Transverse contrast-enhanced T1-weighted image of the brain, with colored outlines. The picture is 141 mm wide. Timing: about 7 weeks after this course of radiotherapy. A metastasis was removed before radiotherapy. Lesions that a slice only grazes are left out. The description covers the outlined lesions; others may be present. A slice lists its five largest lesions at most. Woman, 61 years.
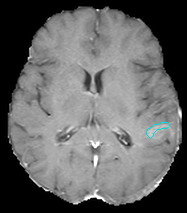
Cyan: tumor.
There is outlined tissue at the site of surgery in the left temporoparietal region, measuring 18 × 8 mm. Its enhancement is faint at this level.